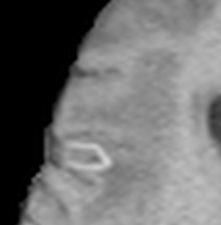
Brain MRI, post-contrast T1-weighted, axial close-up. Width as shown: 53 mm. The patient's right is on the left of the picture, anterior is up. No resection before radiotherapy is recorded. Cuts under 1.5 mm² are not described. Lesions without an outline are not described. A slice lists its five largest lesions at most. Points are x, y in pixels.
In the right frontal lobe there is a faint lesion, 13 × 9 mm. In the picture: (85, 156).